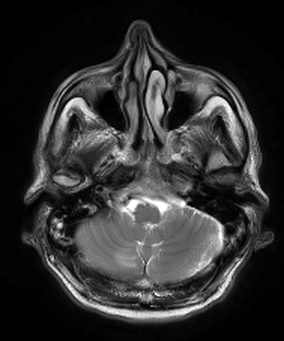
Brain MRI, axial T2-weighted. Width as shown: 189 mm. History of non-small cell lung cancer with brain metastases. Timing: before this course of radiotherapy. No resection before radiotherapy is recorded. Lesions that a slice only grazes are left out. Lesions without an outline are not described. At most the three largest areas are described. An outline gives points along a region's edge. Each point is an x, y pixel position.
- An area of bright signal 22 × 19 mm across, edema or treatment change, touches no outlined lesion on this slice. Extent of the bright signal: outline 125,242 131,243 134,250 140,256 139,261 141,269 132,274 119,270 115,266 112,257 113,251 121,247.